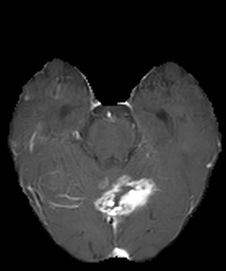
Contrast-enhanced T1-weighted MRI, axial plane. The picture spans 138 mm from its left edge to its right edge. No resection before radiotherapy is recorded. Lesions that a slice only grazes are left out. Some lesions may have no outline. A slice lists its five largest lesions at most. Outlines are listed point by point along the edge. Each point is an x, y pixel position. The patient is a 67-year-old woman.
An enhancing metastasis on both sides of the midline measures 40 × 26 mm. It has a non-enhancing center. Position: outline 123,174 133,179 149,178 155,183 157,191 152,193 147,203 132,215 116,220 96,210 94,201.